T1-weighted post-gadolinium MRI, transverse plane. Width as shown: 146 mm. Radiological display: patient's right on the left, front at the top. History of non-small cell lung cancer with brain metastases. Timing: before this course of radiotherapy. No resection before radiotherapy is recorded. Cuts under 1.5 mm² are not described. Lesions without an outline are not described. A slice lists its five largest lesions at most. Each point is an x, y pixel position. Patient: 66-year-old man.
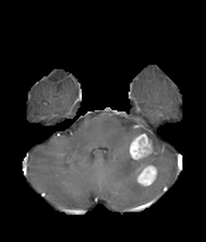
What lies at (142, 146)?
In the left cerebellar hemisphere there is an enhancing metastasis, 20 × 16 mm.